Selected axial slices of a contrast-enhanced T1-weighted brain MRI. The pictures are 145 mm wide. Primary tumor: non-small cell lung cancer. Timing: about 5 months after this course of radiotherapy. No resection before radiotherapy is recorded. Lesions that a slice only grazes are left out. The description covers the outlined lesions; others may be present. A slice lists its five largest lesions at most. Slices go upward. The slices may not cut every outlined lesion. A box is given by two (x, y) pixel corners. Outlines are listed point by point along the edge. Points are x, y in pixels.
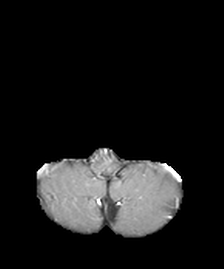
Slice 1: Lesion in the right cerebellar hemisphere, 2 mm, box (86, 184)-(89, 187).
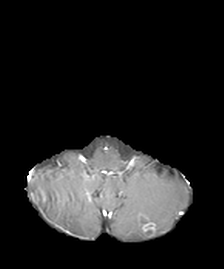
Slice 2: Faint lesion in the left cerebellar hemisphere, 18 × 11 mm, outline (139, 213) (146, 214) (150, 220) (156, 224) (157, 228) (152, 238) (147, 238) (141, 231) (137, 222) (137, 215).
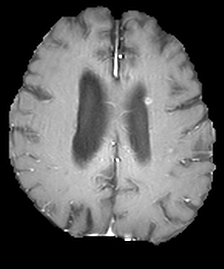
Slice 3: Enhancing nodule in the left frontal lobe, 6 × 5 mm; lesion in the left frontoparietal region, 4 mm, box (168, 148)-(173, 153).
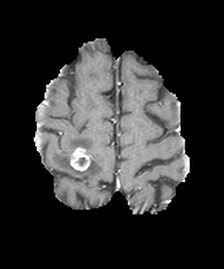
Slice 4: Metastasis in the right frontoparietal region, 17 × 15 mm.
Number of metastases: five; total tumor volume 3.5 mL. The largest by volume, 17 × 15 mm, is in the right frontoparietal region. Three lie above the tentorium and two below it.